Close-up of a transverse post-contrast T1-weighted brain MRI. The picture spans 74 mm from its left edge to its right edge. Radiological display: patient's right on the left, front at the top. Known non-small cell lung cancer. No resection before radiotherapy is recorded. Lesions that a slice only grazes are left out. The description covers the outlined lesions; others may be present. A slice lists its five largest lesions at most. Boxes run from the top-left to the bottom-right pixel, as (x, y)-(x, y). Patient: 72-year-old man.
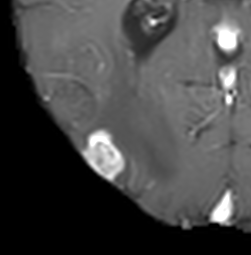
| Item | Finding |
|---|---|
| Lesion 1 | enhancing lesion in the right parieto-occipital region, 17 × 13 mm; box (80, 127)-(128, 181) |